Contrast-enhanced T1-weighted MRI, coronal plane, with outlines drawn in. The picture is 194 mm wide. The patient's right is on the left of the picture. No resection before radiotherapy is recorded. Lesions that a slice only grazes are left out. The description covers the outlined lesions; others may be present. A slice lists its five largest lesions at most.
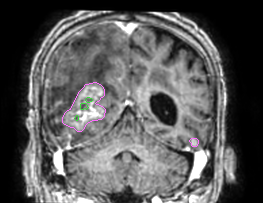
Magenta: tumor; green: necrotic core.
Two lesions are outlined on this slice. A ring-enhancing lesion in the right cerebral hemisphere measures 39 × 27 mm. A small part of it does not enhance. There is an enhancing lesion in the left temporal lobe, measuring 6 × 6 mm.